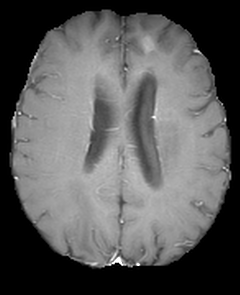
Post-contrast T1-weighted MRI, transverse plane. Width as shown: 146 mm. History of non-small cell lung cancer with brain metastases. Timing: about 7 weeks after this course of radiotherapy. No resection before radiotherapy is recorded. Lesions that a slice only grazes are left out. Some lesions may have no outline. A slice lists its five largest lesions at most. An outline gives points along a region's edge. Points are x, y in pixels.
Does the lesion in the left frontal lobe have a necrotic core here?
No necrotic core is outlined in it.
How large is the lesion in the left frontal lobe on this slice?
About 10 × 8 mm.